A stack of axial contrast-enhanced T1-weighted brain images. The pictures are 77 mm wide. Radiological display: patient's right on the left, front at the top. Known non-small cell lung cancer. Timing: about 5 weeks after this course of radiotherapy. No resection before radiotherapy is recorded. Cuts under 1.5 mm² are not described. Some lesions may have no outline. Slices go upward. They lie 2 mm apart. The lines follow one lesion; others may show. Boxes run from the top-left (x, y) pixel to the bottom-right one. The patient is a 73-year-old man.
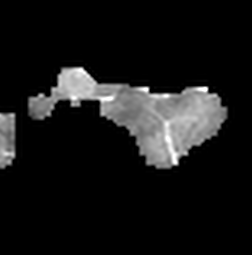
Slice 1: the lesion has no outline here.
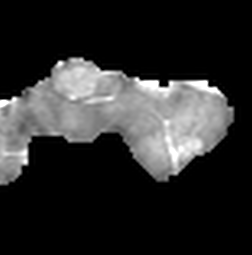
Slice 2: 8 × 6 mm, box (178, 136) to (202, 156).
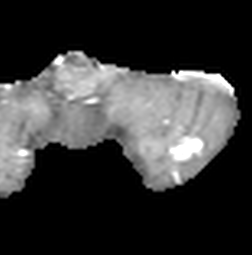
Slice 3: 10 × 8 mm, box (168, 136) to (202, 162).
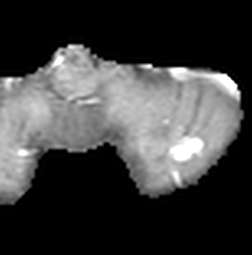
Slice 4: 11 × 8 mm, box (169, 136) to (205, 162).
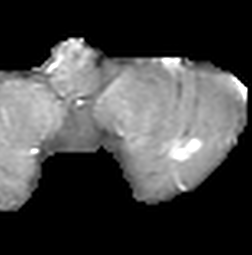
Slice 5: 13 × 11 mm, box (162, 126) to (204, 162).
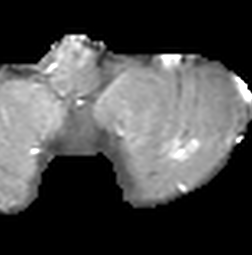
Slice 6: 12 × 10 mm, with a necrotic core, box (162, 126) to (200, 159).
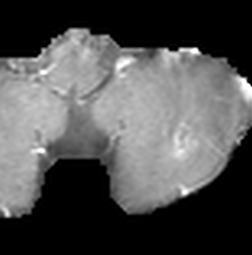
Slice 7: 12 × 8 mm, with a necrotic core, box (168, 126) to (197, 162).
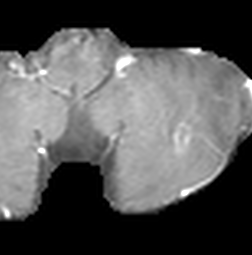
Slice 8: 11 × 6 mm, with a necrotic core, box (172, 124) to (192, 159).
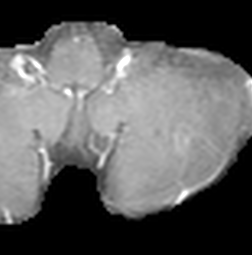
Slice 9: 9 × 6 mm, faint, box (175, 126) to (192, 156).
The images show a metastatic lesion in the left cerebellar hemisphere. It measures 13 × 11 mm in the axial plane and 15 mm in total height, with a volume of 0.90 mL. The non-enhancing core makes up 9% of its volume.